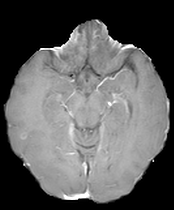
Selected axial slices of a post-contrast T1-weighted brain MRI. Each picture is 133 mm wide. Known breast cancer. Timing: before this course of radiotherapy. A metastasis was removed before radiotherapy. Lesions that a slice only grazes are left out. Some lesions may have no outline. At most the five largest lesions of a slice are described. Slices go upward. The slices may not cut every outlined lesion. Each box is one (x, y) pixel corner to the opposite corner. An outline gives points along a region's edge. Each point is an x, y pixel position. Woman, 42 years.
Slice 1: Lesion in the right temporal lobe, 8 × 7 mm, (22, 136).
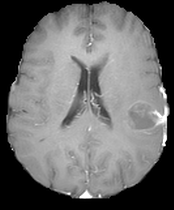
Slice 2: Outlined tissue at the site of surgery in the left cerebral hemisphere, 32 × 28 mm, (141, 116).
- A single metastasis is outlined in the right temporal lobe: 8 × 7 mm, 0.22 mL.
- Outlined tissue at the operated site in the left cerebral hemisphere measures 32 × 27 mm.